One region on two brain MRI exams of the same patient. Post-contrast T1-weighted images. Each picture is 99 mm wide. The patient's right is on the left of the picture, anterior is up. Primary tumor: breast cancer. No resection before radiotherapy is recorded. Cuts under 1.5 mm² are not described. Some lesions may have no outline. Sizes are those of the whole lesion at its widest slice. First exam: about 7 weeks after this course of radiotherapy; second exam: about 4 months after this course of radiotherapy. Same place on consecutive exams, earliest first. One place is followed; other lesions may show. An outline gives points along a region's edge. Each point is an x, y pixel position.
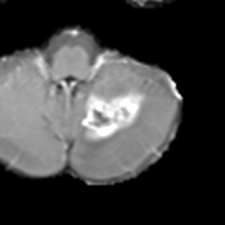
First exam: 33 × 20 mm, 8.4 mL, outline (131, 89) (148, 98) (137, 122) (107, 140) (87, 140) (82, 122) (88, 99) (118, 97).
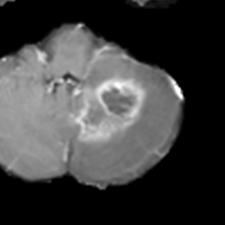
Second exam: 40 × 26 mm, 16 mL, outline (115, 72) (132, 76) (147, 89) (142, 117) (124, 135) (108, 144) (83, 144) (79, 142) (78, 128) (70, 126) (67, 119) (78, 109) (80, 97) (76, 92) (93, 87).
{"lesion": "lesion in the left cerebellar hemisphere", "second exam": "has grown from 33 to 40 mm (volume 8.4 to 16 mL)"}